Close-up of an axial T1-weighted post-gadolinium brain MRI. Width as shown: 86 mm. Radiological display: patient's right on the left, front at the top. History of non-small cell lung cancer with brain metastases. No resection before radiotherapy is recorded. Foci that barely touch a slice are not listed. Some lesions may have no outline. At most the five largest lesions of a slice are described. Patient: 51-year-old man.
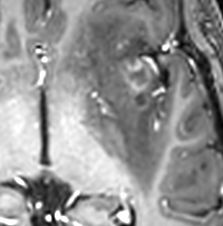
{"lesion 1": "enhancing mass in the left cerebral hemisphere, 17 × 16 mm"}